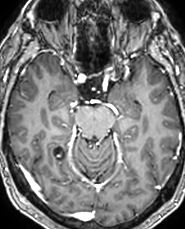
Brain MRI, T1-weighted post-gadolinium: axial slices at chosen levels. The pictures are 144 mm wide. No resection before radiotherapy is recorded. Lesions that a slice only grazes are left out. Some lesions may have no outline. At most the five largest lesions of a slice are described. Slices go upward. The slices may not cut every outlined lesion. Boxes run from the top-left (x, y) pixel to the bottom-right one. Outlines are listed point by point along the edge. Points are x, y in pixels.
Slice 1: Enhancing metastasis near the tentorium on the right, 5 × 4 mm, outline 61,152 62,157 57,158 56,156.
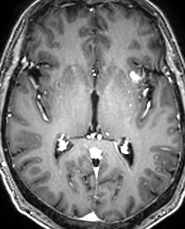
Slice 2: Metastasis in the left subinsular region, 13 × 9 mm, outline 132,71 139,75 146,74 146,77 138,83 134,83 129,75.
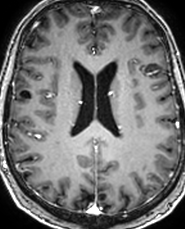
Slice 3: Metastatic lesion in the left frontal lobe, 9 × 4 mm, outline 155,70 158,70 158,73 152,76 149,74 147,74 148,72 152,72.
- The exam shows three outlined metastases, 0.58 mL in all.
- The largest by volume, 13 × 9 mm, is in the left subinsular region.